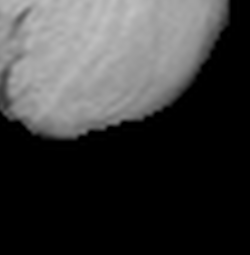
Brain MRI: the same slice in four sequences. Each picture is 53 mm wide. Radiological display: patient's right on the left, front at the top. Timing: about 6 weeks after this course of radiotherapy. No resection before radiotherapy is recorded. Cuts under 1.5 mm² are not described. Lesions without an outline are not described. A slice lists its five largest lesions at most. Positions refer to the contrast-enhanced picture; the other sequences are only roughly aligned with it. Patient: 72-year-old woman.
Pre-contrast T1-weighted image.
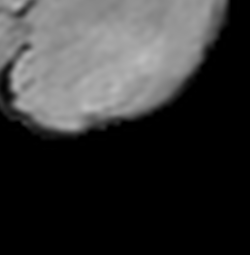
T2 FLAIR image.
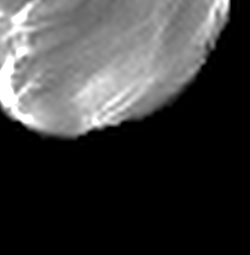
T2-weighted image.
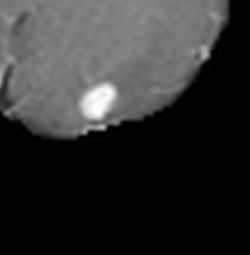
Contrast-enhanced T1-weighted image.
Findings: An enhancing metastasis in the left cerebellar hemisphere measures 10 × 8 mm. T2/FLAIR-bright signal around it, in keeping with edema, spans 31 × 18 mm.
Impression: Enhancing nodule in the left cerebellar hemisphere.